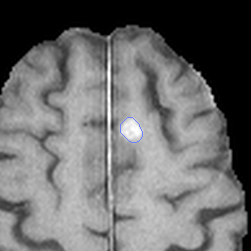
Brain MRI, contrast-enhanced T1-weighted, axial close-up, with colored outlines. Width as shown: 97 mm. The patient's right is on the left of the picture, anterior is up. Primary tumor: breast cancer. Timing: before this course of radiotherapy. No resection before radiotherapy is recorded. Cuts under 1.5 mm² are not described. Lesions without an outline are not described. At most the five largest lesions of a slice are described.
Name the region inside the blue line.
A metastasis in the left frontal lobe measures 10 × 8 mm.